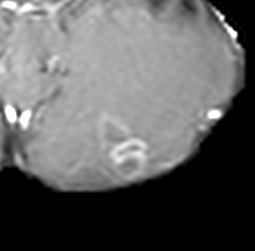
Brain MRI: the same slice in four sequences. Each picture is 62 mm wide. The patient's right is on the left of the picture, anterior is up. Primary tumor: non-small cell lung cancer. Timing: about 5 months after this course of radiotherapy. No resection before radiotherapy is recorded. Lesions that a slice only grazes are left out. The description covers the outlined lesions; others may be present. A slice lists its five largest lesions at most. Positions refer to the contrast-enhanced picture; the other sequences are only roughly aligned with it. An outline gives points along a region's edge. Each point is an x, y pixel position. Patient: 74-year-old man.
T1-weighted post-gadolinium image.
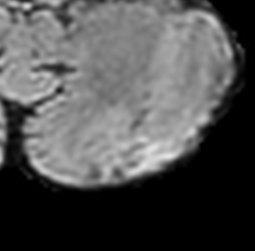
T2 FLAIR image.
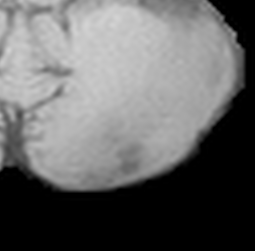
Pre-contrast T1-weighted image.
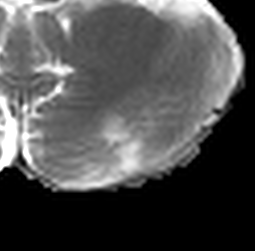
T2-weighted image.
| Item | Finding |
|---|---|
| Lesion 1 | poorly enhancing lesion in the left cerebellar hemisphere, 18 × 10 mm, edema 8 × 8 mm beside it; outline (104, 113) (121, 118) (146, 143) (149, 154) (137, 179) (123, 179) (101, 148) (97, 119) |